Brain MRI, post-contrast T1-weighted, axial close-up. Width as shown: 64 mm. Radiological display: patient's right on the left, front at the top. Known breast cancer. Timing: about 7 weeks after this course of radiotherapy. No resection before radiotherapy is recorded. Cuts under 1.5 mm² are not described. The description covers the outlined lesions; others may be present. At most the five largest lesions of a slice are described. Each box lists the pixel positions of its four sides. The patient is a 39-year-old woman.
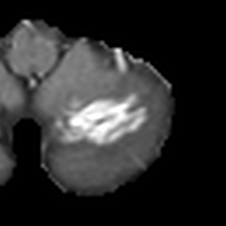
- An enhancing metastasis, 26 × 16 mm, lies in the left cerebellar hemisphere. Location in the picture: box left=55, top=92, right=147, bottom=147.